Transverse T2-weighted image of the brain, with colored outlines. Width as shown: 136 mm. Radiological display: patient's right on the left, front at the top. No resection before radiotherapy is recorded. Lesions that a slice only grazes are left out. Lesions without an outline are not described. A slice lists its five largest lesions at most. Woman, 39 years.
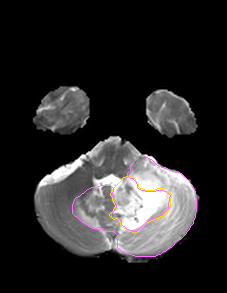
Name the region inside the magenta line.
Edema, covering 20.2 cm² of this slice.
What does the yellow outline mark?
A lesion, 39 × 33 mm, lies in the left cerebellar hemisphere.